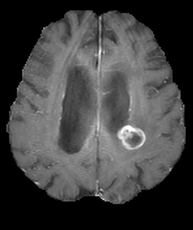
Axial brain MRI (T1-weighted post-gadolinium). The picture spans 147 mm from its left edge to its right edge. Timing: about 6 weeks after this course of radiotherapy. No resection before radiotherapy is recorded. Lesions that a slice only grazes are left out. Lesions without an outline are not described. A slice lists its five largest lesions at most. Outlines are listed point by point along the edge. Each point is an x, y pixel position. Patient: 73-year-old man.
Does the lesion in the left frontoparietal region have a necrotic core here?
Yes, a necrotic core is outlined in it.
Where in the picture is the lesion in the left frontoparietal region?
Outline 127,124 141,128 147,136 144,146 137,151 128,151 123,148 116,134 119,129.